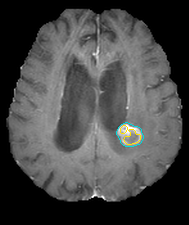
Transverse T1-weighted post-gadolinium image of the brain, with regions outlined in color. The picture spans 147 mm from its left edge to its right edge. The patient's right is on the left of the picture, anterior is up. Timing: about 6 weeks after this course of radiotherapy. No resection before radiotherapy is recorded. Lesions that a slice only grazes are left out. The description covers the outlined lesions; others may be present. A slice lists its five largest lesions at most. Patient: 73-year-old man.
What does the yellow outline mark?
The necrotic core, 13 × 11 mm.
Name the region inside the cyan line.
A ring-enhancing metastasis in the left frontoparietal region measures 21 × 18 mm. It is partly non-enhancing, probably from necrosis.